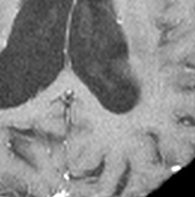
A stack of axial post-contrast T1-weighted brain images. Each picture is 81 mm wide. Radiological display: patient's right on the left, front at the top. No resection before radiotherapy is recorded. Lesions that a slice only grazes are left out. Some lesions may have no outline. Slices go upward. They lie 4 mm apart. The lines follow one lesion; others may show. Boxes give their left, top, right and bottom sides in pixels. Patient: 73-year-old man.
Slice 1: the lesion has no outline here.
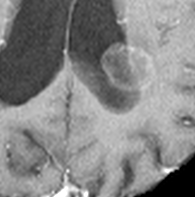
Slice 2: 24 × 19 mm, with a necrotic core, box left=100, top=42, right=155, bottom=91.
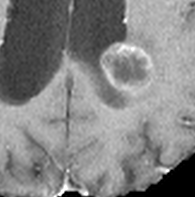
Slice 3: 24 × 21 mm, with a necrotic core, box left=100, top=42, right=155, bottom=95.
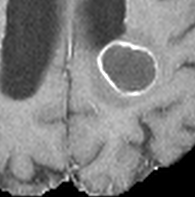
Slice 4: 28 × 24 mm, with a necrotic core, box left=95, top=40, right=159, bottom=98.
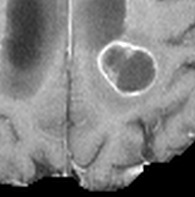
Slice 5: 28 × 24 mm, with a necrotic core, box left=95, top=40, right=160, bottom=98.
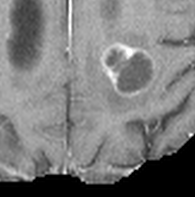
Slice 6: 26 × 21 mm, with a necrotic core, box left=100, top=42, right=155, bottom=97.
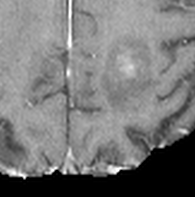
Slice 7: 16 × 14 mm, faint, box left=108, top=47, right=143, bottom=83.
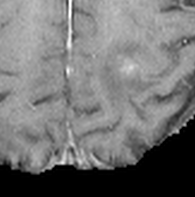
Slice 8: 12 × 9 mm, faint, box left=112, top=54, right=139, bottom=79.
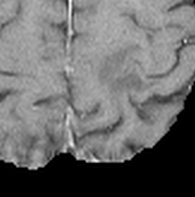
Slice 9: the lesion has no outline here.
- The images show a metastatic lesion in the left frontoparietal region.
- It measures 28 × 24 mm in the axial plane and 29 mm in total height, with a volume of 9.4 mL.
- About 49% of the lesion is necrotic.